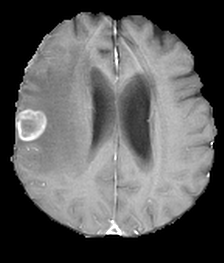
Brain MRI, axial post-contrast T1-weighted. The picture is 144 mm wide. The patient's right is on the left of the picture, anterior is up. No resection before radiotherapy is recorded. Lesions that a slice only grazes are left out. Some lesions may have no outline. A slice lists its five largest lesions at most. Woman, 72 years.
A metastasis, 24 × 21 mm, lies in the right frontoparietal region. Its center does not enhance, in keeping with necrosis.